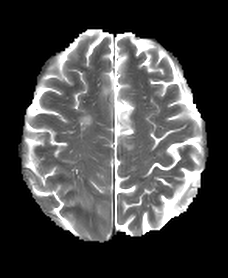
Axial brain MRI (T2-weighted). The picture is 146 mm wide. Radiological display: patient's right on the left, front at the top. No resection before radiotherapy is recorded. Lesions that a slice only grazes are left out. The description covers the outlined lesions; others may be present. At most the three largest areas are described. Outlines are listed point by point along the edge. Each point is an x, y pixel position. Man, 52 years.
{"edema 1": "10 × 7 mm in the right frontal lobe; outline (88, 116) (94, 117) (93, 124) (90, 127) (82, 127) (81, 119) (86, 119)"}